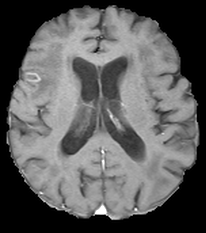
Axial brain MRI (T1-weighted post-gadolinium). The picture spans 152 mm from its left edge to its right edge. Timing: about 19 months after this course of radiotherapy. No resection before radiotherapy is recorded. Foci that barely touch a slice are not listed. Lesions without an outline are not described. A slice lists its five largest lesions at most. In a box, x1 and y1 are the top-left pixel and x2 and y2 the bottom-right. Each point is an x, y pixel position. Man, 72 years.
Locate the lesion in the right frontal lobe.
Box x1=25 y1=72 x2=41 y2=83.
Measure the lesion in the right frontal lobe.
About 13 × 8 mm.
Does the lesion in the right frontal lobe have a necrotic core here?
Yes, a necrotic core is outlined in it.